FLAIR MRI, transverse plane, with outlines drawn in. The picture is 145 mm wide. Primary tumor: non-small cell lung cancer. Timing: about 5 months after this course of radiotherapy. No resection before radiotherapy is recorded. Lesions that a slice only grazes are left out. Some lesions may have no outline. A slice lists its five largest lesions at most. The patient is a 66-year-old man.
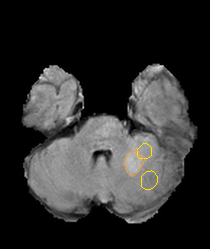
Yellow: tumor; orange: edema.
{"outlined lesions": 2, "lesion 1": "lesion in the left posterior fossa, 11 × 10 mm, edema 18 × 13 mm", "lesion 2": "lesion in the left cerebellar hemisphere, 13 × 11 mm, no edema outlined"}